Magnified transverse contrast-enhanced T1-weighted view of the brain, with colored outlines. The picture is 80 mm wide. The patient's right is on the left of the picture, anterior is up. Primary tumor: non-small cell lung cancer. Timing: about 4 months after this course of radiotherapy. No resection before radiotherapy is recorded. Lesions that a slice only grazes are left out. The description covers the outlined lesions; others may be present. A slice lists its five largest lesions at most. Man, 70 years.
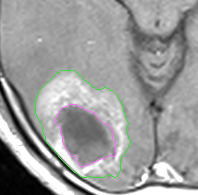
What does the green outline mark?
An enhancing metastasis in the right cerebral hemisphere measures 48 × 34 mm. It enhances as a rim around a necrotic center.
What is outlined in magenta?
The necrotic core, 29 × 20 mm.